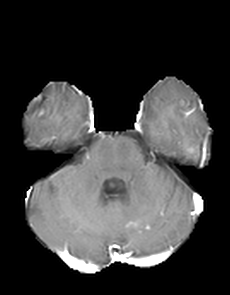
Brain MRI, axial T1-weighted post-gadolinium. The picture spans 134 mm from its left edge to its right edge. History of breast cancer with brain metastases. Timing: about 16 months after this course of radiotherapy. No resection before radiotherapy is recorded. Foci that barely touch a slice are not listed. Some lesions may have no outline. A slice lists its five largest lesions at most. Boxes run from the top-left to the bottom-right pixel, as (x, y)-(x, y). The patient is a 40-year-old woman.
- There is a poorly enhancing lesion in the left cerebellar hemisphere, measuring 15 × 8 mm. Location in the picture: box (125, 219)-(150, 232).